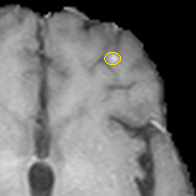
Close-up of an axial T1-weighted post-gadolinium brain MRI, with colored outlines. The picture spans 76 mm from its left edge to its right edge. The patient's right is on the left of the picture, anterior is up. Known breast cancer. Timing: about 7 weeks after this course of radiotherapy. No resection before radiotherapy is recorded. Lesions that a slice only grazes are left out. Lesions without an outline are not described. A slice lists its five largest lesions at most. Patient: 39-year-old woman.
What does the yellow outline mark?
A poorly enhancing lesion at the surface of the left frontal lobe measures 6 × 5 mm.